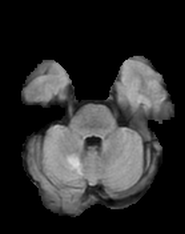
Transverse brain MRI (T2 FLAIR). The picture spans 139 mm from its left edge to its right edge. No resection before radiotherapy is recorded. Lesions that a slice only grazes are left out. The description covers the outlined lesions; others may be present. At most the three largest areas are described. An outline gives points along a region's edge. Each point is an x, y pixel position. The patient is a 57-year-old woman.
Findings: A lesion of 10 × 6 mm in the right cerebellar hemisphere has surrounding bright signal, in keeping with edema, over 16 × 8 mm. Extent of the bright signal: outline 71,155 74,155 79,159 82,173 81,175 77,173 77,169 75,164 67,161 68,157.
Impression: Perilesional edema.